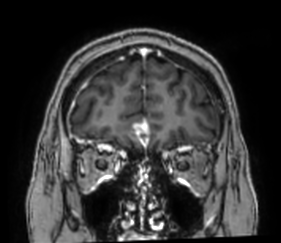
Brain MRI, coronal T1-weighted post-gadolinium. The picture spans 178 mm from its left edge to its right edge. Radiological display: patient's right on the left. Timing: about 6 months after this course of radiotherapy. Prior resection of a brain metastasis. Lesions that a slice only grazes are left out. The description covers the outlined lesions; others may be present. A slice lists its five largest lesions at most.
A metastatic lesion, 18 × 14 mm, lies in the paramedian frontal region. It is partly non-enhancing, probably from necrosis.